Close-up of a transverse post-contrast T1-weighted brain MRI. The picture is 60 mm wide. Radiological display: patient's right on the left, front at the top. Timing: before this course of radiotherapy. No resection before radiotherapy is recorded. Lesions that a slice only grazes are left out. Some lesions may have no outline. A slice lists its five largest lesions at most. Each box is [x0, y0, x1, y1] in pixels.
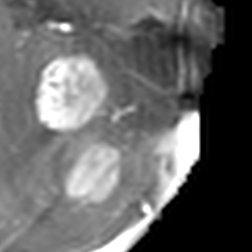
An enhancing lesion in the left cerebellar hemisphere measures 21 × 18 mm. Location in the picture: box [32, 52, 108, 133]. A metastasis in the left cerebellar hemisphere measures 17 × 14 mm. Location in the picture: box [65, 140, 124, 204].